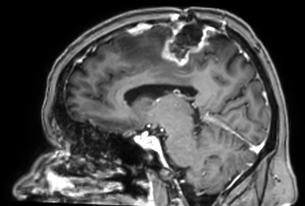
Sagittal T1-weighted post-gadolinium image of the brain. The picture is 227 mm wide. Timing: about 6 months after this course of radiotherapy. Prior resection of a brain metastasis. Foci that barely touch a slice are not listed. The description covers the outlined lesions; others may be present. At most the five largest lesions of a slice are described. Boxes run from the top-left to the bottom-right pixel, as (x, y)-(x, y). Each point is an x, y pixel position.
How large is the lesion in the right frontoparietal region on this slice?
About 44 × 30 mm.
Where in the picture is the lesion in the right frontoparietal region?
Box (161, 23)-(215, 67).
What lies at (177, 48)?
Enhancing tissue at the operated site, 44 × 30 mm, lies in the right frontoparietal region. Its center does not enhance.